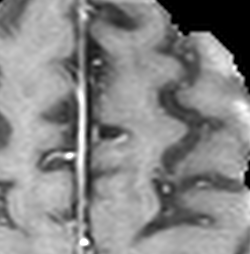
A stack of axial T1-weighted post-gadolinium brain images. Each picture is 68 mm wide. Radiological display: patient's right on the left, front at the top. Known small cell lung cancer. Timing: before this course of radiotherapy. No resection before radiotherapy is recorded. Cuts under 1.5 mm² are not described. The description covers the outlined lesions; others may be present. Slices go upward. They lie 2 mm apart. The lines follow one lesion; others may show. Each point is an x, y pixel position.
Slice 1: the lesion has no outline here.
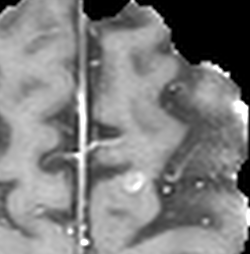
Slice 2: 7 × 6 mm, (134, 182).
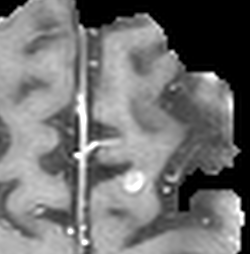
Slice 3: 8 × 6 mm, (133, 181).
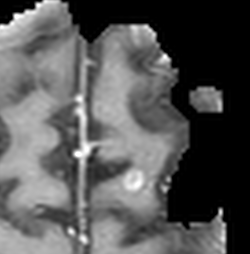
Slice 4: 7 × 6 mm, (134, 180).
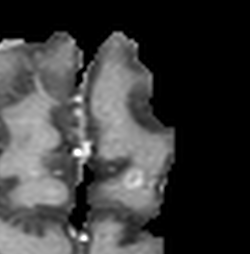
Slice 5: 6 × 5 mm, (132, 180).
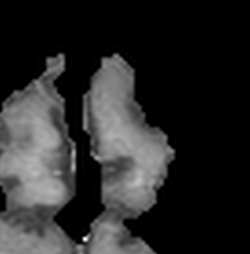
Slice 6: the lesion has no outline here.
Findings: The images show an enhancing metastasis in the left frontal lobe. It measures 8 × 6 mm in the axial plane and 9 mm in total height, with a volume of 0.24 mL.